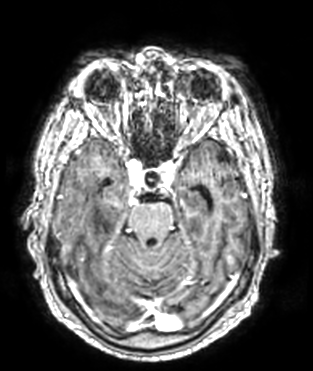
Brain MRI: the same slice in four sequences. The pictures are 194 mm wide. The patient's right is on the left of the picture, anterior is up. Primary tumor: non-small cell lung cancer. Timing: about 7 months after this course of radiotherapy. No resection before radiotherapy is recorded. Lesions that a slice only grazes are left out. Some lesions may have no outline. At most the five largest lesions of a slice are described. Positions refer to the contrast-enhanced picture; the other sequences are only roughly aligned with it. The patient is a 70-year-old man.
T1-weighted post-gadolinium image.
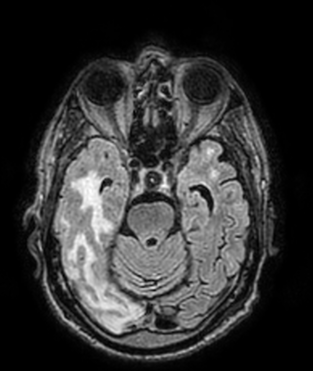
FLAIR image.
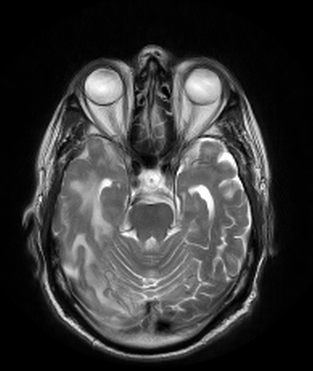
T2-weighted image.
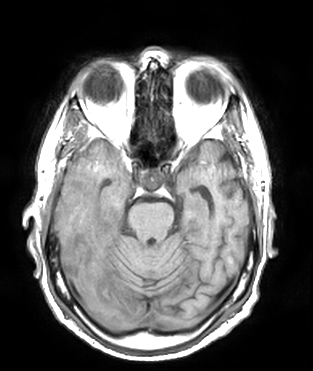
Unenhanced T1-weighted image.
Two lesions are outlined on this slice. An enhancing mass in the right cerebral hemisphere measures 18 × 8 mm. Bright T2/FLAIR signal (edema or treatment change) of 67 × 37 mm surrounds it. An enhancing metastasis, 9 × 7 mm, lies in the left temporal lobe. No surrounding edema is seen on this slice.